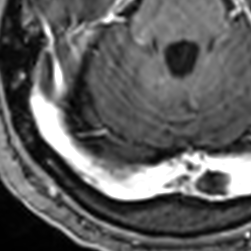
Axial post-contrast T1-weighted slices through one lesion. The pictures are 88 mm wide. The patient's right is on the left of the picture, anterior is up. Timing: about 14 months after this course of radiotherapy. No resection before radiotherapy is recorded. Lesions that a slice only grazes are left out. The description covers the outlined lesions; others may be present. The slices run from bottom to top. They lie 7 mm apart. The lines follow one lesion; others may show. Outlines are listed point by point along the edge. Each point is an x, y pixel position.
Slice 1: the lesion has no outline here.
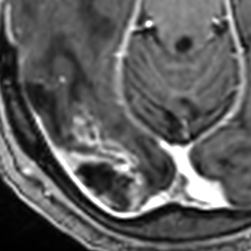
Slice 2: 41 × 23 mm, with a necrotic core, outline 79,105 87,107 99,120 99,130 104,138 121,142 139,160 135,171 144,176 145,194 138,207 132,210 104,209 74,179 59,155 58,147 83,153 91,151 89,148 75,144 70,131 73,117 80,111.
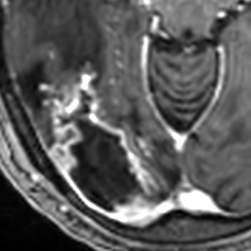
Slice 3: 60 × 32 mm, with a necrotic core, outline 85,67 96,75 105,116 154,146 147,161 160,188 149,199 165,205 146,221 117,221 99,212 47,156 53,137 45,101 52,96 42,86 57,88.
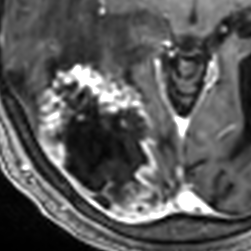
Slice 4: 62 × 40 mm, with a necrotic core, outline 77,64 130,85 153,120 162,192 152,199 162,205 149,221 117,221 94,207 39,146 39,94 58,70.
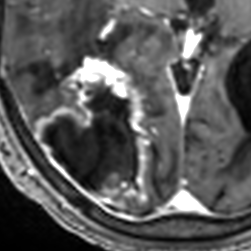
Slice 5: 56 × 42 mm, with a necrotic core, outline 86,56 120,66 144,94 153,139 150,200 141,207 134,201 121,211 94,204 33,137 34,121 65,102 62,79.
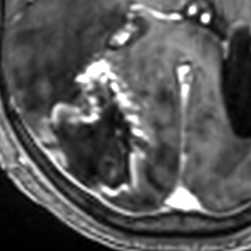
Slice 6: 53 × 43 mm, with a necrotic core, outline 107,52 136,99 147,103 157,132 141,192 107,205 63,176 32,140 42,116 80,94 75,74.
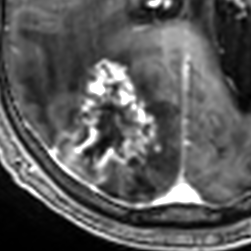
Slice 7: 46 × 39 mm, with a necrotic core, outline 102,59 127,68 137,95 156,118 156,142 162,150 157,153 149,145 144,163 134,157 128,163 133,168 129,177 112,162 107,181 88,187 67,175 49,148 60,130 75,128 84,87 94,64.
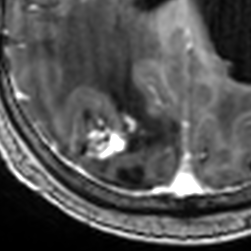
Slice 8: 20 × 14 mm in two parts, parts at outline 99,120 105,127 119,124 126,133 127,147 108,159 98,159 90,154 90,141 87,135 93,128 100,128 and outline 123,116 129,116 136,120 136,129 133,132 127,129 127,124.
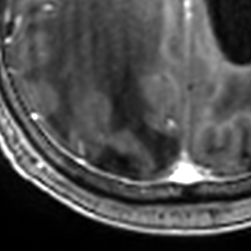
Slice 9: the lesion has no outline here.
The images show a ring-enhancing metastasis in the right cerebral hemisphere. Overall size: 62 × 40 mm axially, 51 mm craniocaudally; volume 53 mL. About 43% of the lesion is necrotic.